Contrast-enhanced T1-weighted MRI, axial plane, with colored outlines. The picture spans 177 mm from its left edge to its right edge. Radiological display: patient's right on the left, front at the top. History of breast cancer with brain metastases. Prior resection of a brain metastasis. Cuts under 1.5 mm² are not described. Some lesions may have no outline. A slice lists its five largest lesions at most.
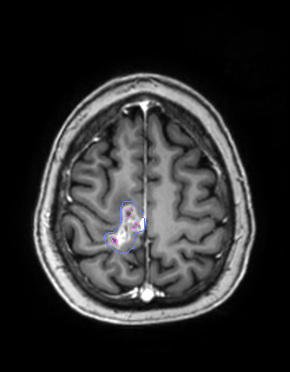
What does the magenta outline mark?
The non-enhancing core, 4 mm.
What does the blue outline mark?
Enhancing tissue at the operated site, 32 × 22 mm, lies over the right frontoparietal region. Its center does not enhance.